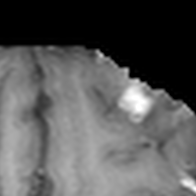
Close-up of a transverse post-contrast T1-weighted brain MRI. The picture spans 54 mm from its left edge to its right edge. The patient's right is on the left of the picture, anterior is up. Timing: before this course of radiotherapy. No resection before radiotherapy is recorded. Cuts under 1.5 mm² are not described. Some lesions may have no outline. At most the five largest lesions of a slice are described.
Findings: In the left frontal lobe there is an enhancing lesion, 12 × 9 mm.
Impression: Metastasis in the left frontal lobe.